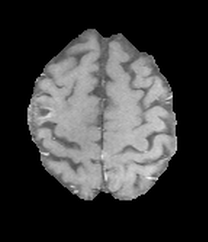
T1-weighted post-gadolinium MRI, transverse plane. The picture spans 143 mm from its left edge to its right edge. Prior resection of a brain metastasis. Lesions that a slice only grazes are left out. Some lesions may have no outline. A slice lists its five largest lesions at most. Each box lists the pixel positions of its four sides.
Outlined tissue at the site of surgery, 15 × 12 mm, lies in the right frontoparietal region. Its enhancement is faint at this level. In the picture: box left=35, top=104, right=55, bottom=124.